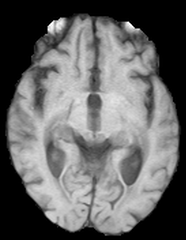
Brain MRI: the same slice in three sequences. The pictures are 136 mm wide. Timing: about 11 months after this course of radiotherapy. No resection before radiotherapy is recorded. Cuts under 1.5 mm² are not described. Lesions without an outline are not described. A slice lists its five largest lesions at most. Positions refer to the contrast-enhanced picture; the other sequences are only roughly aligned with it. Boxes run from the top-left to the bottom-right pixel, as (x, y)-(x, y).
Pre-contrast T1-weighted image.
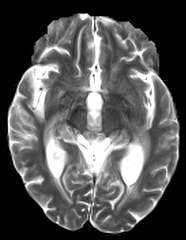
T2-weighted image.
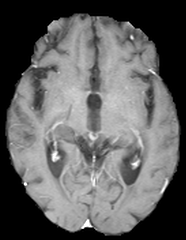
Post-contrast T1-weighted image.
Findings: There is a metastasis at the surface of the left frontal lobe, measuring 5 × 4 mm. Position: box (129, 34)-(134, 41).
Impression: Metastasis at the surface of the left frontal lobe.